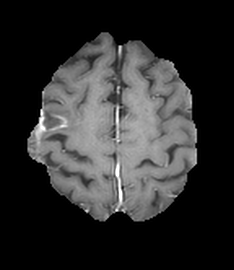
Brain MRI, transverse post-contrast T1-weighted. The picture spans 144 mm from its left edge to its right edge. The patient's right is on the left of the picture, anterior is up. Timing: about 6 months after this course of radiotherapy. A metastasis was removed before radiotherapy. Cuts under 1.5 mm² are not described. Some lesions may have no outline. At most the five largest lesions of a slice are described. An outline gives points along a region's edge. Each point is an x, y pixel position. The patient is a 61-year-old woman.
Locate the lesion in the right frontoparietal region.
Outline 48,113 64,115 70,124 63,130 42,131 40,129 40,120 43,115, leaving out outline 51,117 60,119 61,124 55,128 47,128 44,125 44,121.
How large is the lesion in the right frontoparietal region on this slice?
About 19 × 12 mm.